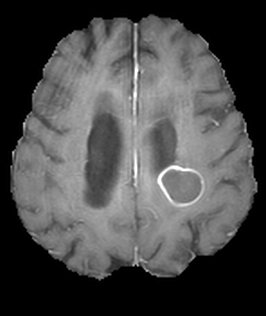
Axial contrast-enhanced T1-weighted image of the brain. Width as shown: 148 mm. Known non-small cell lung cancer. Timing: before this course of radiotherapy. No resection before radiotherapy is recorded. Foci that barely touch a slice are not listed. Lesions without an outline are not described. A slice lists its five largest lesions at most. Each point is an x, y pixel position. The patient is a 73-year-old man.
- In the left frontoparietal region there is a centrally necrotic metastasis, 28 × 24 mm. A rim of enhancement surrounds a non-enhancing core. In the picture: (182, 186).